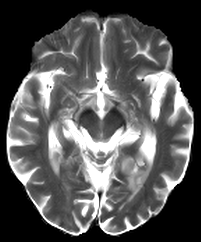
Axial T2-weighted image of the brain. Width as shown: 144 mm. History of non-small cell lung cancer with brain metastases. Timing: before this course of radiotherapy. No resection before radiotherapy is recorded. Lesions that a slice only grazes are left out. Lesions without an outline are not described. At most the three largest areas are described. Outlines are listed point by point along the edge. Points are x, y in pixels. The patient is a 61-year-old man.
Bright signal of 28 × 10 mm, edema or treatment change, borders a 14 × 13 mm lesion in the left cerebral hemisphere. Extent of the bright signal: outline (140, 166) (143, 167) (144, 172) (138, 180) (138, 189) (134, 193) (131, 198) (132, 199) (131, 203) (127, 203) (129, 194) (131, 192) (129, 188) (129, 182) (127, 177) (129, 175) (135, 175) (139, 170). A further patch of bright signal, 15 × 6 mm, borders the same lesion. Extent of the bright signal: outline (128, 156) (134, 156) (134, 159) (128, 159) (123, 165) (123, 171) (120, 172) (120, 163).